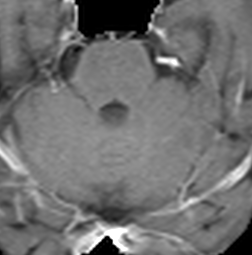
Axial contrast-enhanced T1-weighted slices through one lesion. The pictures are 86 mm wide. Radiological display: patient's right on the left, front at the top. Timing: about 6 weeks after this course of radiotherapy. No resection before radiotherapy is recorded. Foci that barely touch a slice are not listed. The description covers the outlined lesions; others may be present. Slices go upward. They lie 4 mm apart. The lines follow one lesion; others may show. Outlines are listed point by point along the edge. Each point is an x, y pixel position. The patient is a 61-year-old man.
Slice 1: the lesion has no outline here.
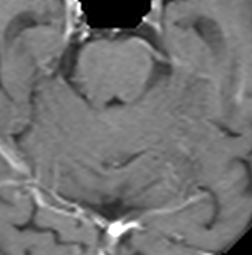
Slice 2: 5 × 4 mm, faint, outline (182, 142) (189, 149) (188, 157) (181, 157) (177, 152).
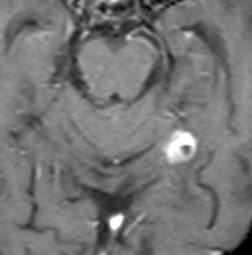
Slice 3: 14 × 13 mm, outline (178, 126) (197, 136) (198, 153) (188, 163) (170, 167) (160, 153) (160, 143).
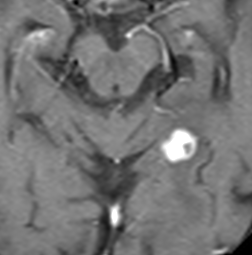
Slice 4: 15 × 14 mm, outline (175, 125) (192, 128) (198, 138) (198, 156) (179, 166) (170, 164) (160, 150) (160, 140).
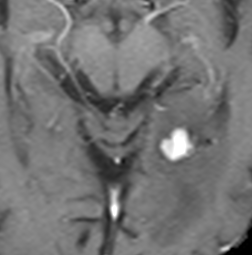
Slice 5: 14 × 12 mm, outline (178, 127) (189, 131) (195, 141) (195, 150) (185, 160) (167, 163) (160, 153) (160, 140).
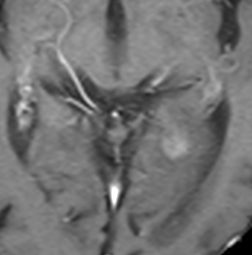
Slice 6: 12 × 11 mm, outline (179, 127) (194, 139) (195, 147) (188, 157) (170, 160) (163, 153) (163, 137).
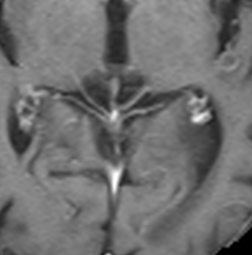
Slice 7: the lesion has no outline here.
Findings: There is an enhancing lesion near the tentorium on the left. Overall size: 15 × 14 mm axially, 20 mm craniocaudally; volume 1.8 mL.